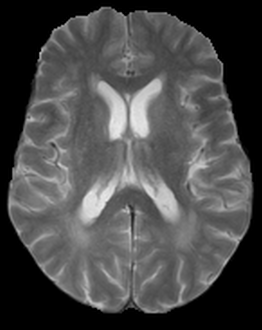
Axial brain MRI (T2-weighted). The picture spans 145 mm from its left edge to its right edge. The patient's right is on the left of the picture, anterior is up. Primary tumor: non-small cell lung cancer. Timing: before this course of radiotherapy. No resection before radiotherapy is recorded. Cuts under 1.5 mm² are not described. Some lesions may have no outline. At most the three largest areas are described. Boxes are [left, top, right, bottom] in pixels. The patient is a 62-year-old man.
- Edema of 28 × 22 mm is seen at this level, with no outlined lesion in it. Extent of the bright signal: box [158, 206, 204, 251].